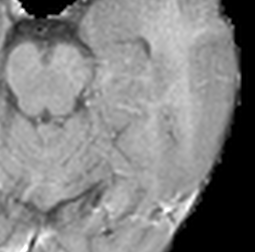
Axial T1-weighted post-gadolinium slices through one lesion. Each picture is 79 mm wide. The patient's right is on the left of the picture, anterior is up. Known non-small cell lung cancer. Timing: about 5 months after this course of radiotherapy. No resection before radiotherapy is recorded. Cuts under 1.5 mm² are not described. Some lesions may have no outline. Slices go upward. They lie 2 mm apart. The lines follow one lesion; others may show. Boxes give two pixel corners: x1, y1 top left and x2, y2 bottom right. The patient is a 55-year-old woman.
Slice 1: the lesion has no outline here.
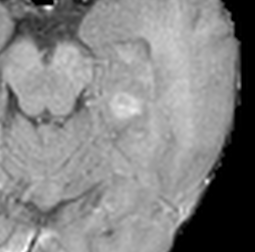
Slice 2: 11 × 8 mm, box x1=110 y1=92 x2=144 y2=119.
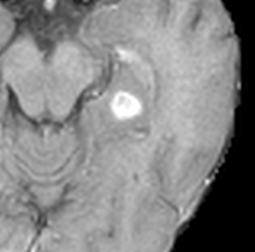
Slice 3: 11 × 10 mm, box x1=108 y1=89 x2=144 y2=121.
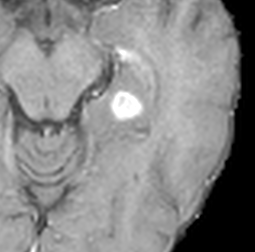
Slice 4: 11 × 10 mm, box x1=108 y1=89 x2=144 y2=122.
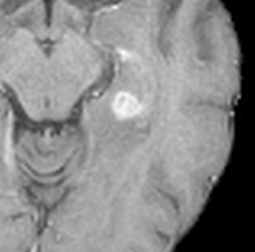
Slice 5: 13 × 10 mm, box x1=108 y1=89 x2=151 y2=122.
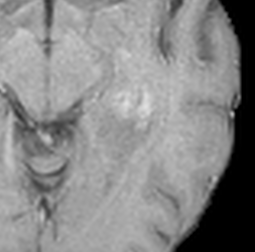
Slice 6: 13 × 12 mm, faint, box x1=110 y1=86 x2=151 y2=120.
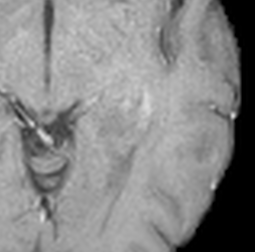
Slice 7: 8 × 4 mm, faint, box x1=137 y1=93 x2=151 y2=117.
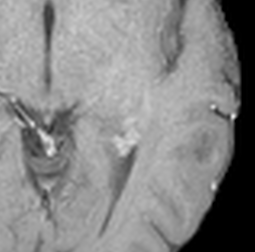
Slice 8: the lesion has no outline here.
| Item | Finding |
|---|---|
| Lesion | enhancing lesion in the left cerebral hemisphere |
| Size | 13 × 12 mm axial, 13 mm high, 0.9 mL |